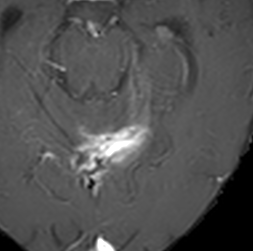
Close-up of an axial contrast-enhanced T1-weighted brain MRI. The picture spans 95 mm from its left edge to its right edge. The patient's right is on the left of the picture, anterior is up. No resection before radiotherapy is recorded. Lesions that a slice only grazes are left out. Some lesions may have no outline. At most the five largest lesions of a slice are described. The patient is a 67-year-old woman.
{"lesion 1": "enhancing mass on both sides of the midline, 33 × 17 mm"}